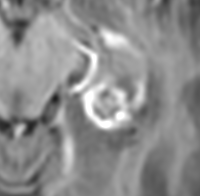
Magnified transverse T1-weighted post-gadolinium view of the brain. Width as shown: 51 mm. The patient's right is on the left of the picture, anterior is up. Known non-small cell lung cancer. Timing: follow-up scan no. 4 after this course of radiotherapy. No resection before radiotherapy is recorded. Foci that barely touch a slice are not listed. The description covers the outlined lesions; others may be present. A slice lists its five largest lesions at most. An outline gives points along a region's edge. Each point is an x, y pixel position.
Findings: An enhancing metastasis in the left cerebral hemisphere measures 22 × 18 mm. It is partly non-enhancing, probably from necrosis. In the picture: outline 111,57 133,57 152,69 144,109 122,132 90,124 80,110 82,92.
Impression: Enhancing metastasis in the left cerebral hemisphere.